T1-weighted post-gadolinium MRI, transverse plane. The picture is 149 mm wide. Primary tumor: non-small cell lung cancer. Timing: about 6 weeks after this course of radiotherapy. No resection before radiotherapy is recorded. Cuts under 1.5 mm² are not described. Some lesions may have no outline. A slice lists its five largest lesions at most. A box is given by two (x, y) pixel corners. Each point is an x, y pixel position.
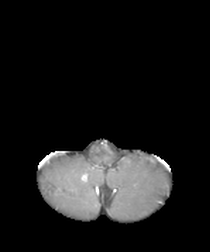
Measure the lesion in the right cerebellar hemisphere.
About 9 × 6 mm.
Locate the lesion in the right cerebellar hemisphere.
Box (80, 172)-(89, 184).
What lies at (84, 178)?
There is an enhancing metastasis in the right cerebellar hemisphere, measuring 9 × 6 mm.